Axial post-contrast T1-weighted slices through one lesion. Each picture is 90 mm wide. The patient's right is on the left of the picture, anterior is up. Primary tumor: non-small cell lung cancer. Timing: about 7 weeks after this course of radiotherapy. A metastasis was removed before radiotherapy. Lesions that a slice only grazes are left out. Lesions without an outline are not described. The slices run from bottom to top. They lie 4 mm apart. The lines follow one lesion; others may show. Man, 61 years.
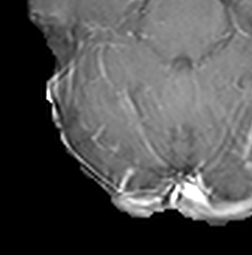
Slice 1: the lesion has no outline here.
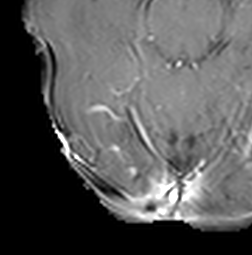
Slice 2: 13 × 9 mm.
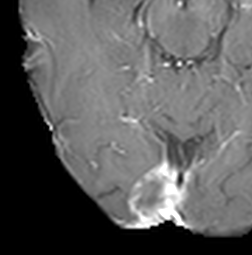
Slice 3: 24 × 19 mm, with a non-enhancing core.
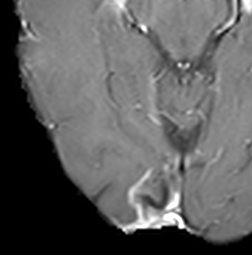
Slice 4: 23 × 20 mm, with a non-enhancing core.
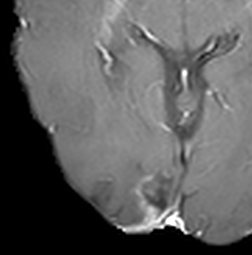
Slice 5: 18 × 9 mm.
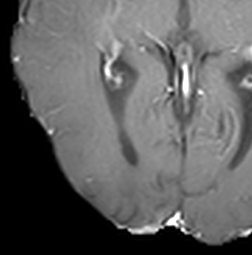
Slice 6: the lesion has no outline here.
{"lesion": "enhancing tissue at the operated site near the tentorium on the right", "size": "24 × 19 mm axial, 18 mm high, 3.1 mL"}